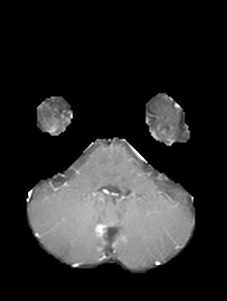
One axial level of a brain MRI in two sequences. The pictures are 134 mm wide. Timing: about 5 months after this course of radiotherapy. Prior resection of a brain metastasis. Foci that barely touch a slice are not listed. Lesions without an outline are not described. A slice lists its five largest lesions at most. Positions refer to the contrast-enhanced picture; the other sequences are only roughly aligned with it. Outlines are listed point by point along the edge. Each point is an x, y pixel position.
Contrast-enhanced T1-weighted image.
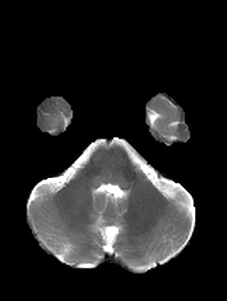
T2-weighted image.
In the right medial cerebellum there is an enhancing metastasis, 9 × 8 mm. Edema of 10 × 5 mm is outlined next to it on this slice. In the picture: outline 96,223 108,225 102,239 94,236. A poorly enhancing lesion, 10 × 5 mm, lies in the left medial cerebellum. Position: outline 119,236 125,236 127,238 127,242 124,244 120,243 116,247 113,247 112,246 112,243 115,241.